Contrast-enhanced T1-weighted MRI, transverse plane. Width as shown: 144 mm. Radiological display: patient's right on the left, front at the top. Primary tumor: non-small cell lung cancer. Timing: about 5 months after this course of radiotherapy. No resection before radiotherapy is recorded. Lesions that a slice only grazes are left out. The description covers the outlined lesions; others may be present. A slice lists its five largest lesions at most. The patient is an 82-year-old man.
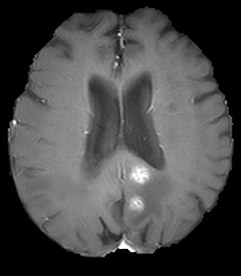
- Two lesions are outlined on this slice.
- There is an enhancing metastasis in the left cerebral hemisphere, measuring 14 × 13 mm.
- A metastasis, 13 × 10 mm, lies in the left parietal lobe.